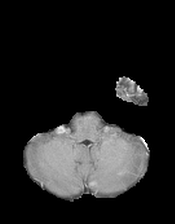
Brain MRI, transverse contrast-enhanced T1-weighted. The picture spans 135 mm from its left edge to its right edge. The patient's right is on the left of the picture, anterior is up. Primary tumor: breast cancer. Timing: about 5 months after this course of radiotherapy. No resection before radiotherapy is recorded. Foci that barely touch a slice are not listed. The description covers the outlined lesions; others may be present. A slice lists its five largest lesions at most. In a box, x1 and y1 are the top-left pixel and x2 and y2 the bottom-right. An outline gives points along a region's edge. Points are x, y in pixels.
At the surface of the right cerebellar hemisphere there is a metastasis, 9 × 7 mm. Position: outline 60,125 65,126 66,133 58,135 56,134 56,130. A faint lesion in the cerebellum near the midline measures 7 × 4 mm. Position: outline 91,181 96,181 98,182 98,185 91,186 89,183. A faint lesion, 5 mm, lies in the left cerebellar hemisphere. In the picture: box x1=110 y1=134 x2=115 y2=140. A lesion, 3 mm, lies in the left cerebellar hemisphere. Its enhancement is faint at this level. Position: box x1=119 y1=171 x2=123 y2=175.